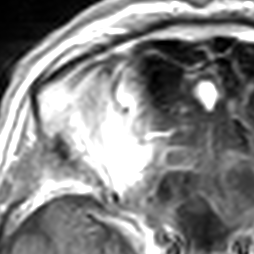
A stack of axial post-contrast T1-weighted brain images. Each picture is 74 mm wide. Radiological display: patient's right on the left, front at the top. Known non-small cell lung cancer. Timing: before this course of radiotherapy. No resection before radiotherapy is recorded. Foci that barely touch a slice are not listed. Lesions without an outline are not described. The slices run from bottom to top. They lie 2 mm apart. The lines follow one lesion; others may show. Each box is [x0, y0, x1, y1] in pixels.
Slice 1: the lesion has no outline here.
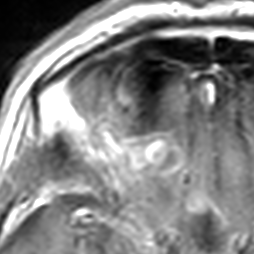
Slice 2: 12 × 9 mm, with a necrotic core, box [149, 140, 184, 174].
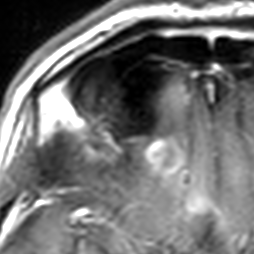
Slice 3: 13 × 11 mm, with a necrotic core, box [142, 139, 187, 177].
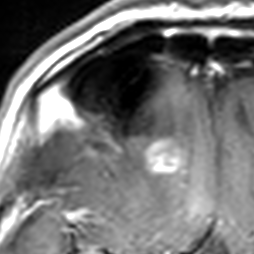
Slice 4: 14 × 11 mm, box [139, 139, 187, 174].
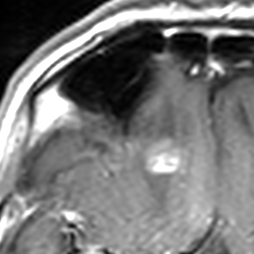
Slice 5: 13 × 12 mm, box [146, 139, 187, 174].
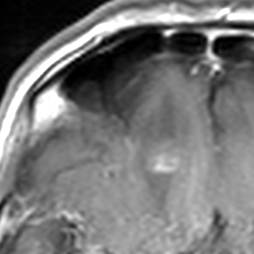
Slice 6: 11 × 10 mm, box [146, 139, 181, 174].
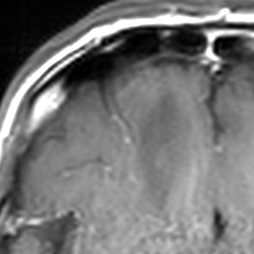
Slice 7: 6 × 4 mm, faint, box [156, 156, 174, 174].
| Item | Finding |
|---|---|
| Lesion | metastatic lesion in the right frontal lobe |
| Size | 14 × 11 mm axial, 11 mm high, 1.0 mL |
| Necrotic core | 5% |